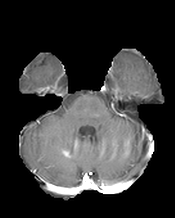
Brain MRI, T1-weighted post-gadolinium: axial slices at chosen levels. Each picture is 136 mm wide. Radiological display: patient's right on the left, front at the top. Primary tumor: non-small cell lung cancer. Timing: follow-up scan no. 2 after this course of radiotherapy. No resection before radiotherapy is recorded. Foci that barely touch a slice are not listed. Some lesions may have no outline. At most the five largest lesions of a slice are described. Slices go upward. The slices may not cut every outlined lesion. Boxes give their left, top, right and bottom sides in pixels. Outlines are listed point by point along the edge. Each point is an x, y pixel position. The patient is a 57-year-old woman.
Slice 1: Enhancing metastasis in the right cerebellar hemisphere, 10 × 5 mm, (65, 153).
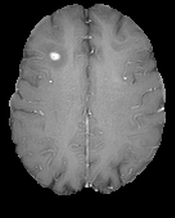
Slice 2: Enhancing nodule in the right frontal lobe, 10 × 9 mm, (54, 56).
{"metastases": "2, total 0.77 mL", "largest by volume": "10 × 9 mm in the right frontal lobe", "compartments": "1 supratentorial, 1 infratentorial"}